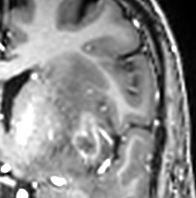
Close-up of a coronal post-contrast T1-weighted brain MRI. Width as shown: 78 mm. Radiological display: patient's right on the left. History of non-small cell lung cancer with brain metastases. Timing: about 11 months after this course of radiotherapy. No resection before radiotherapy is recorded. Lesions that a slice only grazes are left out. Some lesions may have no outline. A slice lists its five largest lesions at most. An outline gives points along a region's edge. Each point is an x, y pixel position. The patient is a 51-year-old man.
Findings: There is an enhancing mass in the left cerebral hemisphere, measuring 20 × 16 mm. It is partly non-enhancing, probably from necrosis. Location in the picture: outline (83, 112) (95, 114) (107, 126) (109, 139) (105, 144) (109, 148) (106, 156) (96, 162) (77, 159) (69, 143) (73, 124).
Impression: Enhancing mass in the left cerebral hemisphere.